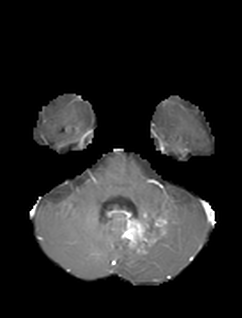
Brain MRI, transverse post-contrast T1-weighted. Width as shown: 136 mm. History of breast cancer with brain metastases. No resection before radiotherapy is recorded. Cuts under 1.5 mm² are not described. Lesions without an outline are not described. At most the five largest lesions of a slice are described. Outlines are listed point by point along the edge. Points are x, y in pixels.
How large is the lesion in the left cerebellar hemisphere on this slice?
About 28 × 25 mm.
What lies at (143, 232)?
An enhancing metastasis, 28 × 25 mm, lies in the left cerebellar hemisphere.